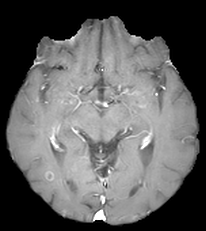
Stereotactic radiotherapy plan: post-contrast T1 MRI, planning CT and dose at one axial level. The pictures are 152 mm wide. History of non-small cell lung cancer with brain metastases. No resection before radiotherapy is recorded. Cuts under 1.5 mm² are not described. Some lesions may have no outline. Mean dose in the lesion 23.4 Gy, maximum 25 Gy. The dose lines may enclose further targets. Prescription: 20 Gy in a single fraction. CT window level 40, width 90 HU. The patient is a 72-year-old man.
A lesion in the right temporo-occipital region measures 8 × 7 mm. It is faint on this slice.
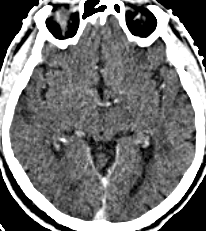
Planning CT at the same level.
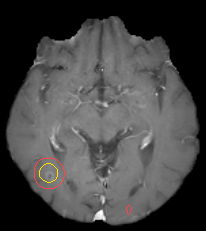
MRI with isodose lines: the yellow line is the prescription dose and the red line half of it.
The prescription line encloses all or nearly all of the lesion on this slice. The prescription dose covers 98% of the lesion's volume.